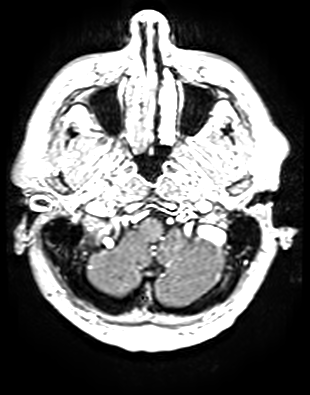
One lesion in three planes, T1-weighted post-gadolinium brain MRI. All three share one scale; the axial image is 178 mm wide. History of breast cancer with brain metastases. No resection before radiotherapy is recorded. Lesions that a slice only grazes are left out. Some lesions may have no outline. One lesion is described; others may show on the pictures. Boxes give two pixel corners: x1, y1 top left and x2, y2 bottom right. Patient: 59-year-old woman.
Axial: 9 × 6 mm, faint, box x1=173 y1=239 x2=187 y2=252.
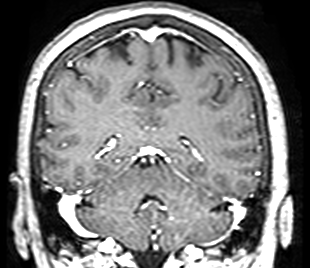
Coronal: 8 × 5 mm, faint, box x1=174 y1=236 x2=187 y2=243.
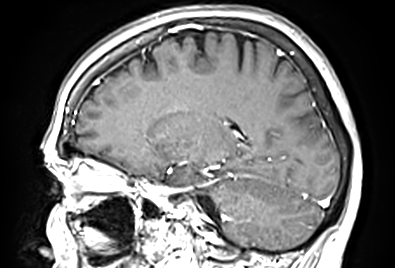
Sagittal: 6 × 4 mm, faint, box x1=240 y1=236 x2=251 y2=243.
Findings: The images show an enhancing metastasis in the left cerebellar hemisphere. Overall size: 9 × 6 mm axially, 4 mm craniocaudally; volume 0.11 mL.